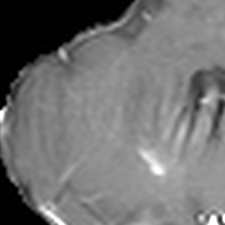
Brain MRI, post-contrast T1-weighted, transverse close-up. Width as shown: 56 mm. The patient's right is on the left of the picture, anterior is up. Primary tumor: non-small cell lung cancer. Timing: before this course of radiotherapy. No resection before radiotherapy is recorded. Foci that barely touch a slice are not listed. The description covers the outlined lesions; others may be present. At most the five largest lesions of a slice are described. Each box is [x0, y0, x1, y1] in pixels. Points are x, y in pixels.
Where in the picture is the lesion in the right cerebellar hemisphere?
Box [139, 150, 167, 179].
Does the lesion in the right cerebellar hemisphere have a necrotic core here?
No necrotic core is outlined in it.
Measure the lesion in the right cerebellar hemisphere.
About 9 × 5 mm.